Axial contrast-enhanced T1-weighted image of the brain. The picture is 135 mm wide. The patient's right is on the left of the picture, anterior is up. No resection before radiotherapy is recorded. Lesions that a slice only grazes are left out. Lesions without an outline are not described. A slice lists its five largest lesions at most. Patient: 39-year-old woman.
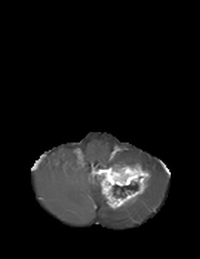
There is an enhancing lesion in the left cerebellar hemisphere, measuring 41 × 32 mm. A small part of it does not enhance.